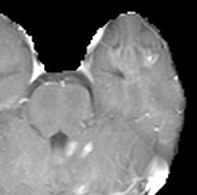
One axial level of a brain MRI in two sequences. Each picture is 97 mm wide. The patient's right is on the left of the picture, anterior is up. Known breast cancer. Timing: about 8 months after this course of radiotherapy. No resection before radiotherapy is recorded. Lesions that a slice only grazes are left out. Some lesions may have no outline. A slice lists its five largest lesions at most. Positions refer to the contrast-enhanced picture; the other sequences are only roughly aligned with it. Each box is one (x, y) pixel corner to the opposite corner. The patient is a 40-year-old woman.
Post-contrast T1-weighted image.
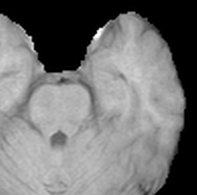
Unenhanced T1-weighted image.
- An enhancing metastasis, 8 × 5 mm, lies in the left posterior fossa. Position: box (66, 141) to (77, 156).
- An enhancing nodule in the left cerebellar hemisphere measures 8 × 6 mm in the part shown. Position: box (72, 184) to (87, 194).
- An enhancing metastasis in the left cerebellar hemisphere measures 8 × 5 mm. In the picture: box (81, 142) to (93, 156).
- In the left temporal lobe there is a lesion, 9 × 5 mm. It is faint on this slice. In the picture: box (142, 54) to (159, 65).